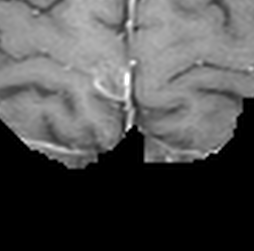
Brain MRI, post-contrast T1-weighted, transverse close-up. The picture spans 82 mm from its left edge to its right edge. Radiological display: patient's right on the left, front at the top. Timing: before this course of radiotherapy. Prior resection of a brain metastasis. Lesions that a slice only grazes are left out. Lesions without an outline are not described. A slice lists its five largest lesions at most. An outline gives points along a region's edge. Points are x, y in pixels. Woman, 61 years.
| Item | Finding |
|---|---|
| Lesion 1 | poorly enhancing lesion in the right frontoparietal region, 11 × 9 mm; outline (104, 57) (116, 61) (122, 67) (125, 73) (122, 82) (114, 82) (108, 77) (100, 82) (92, 79) (92, 67) |